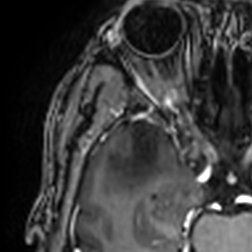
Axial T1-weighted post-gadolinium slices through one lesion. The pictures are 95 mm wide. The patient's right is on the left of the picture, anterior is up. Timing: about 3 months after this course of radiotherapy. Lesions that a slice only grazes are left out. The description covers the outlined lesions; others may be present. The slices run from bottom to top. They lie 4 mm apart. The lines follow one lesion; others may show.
Slice 1: the lesion has no outline here.
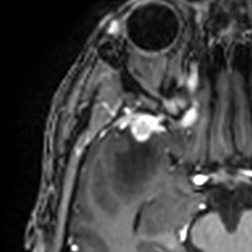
Slice 2: 15 × 10 mm.
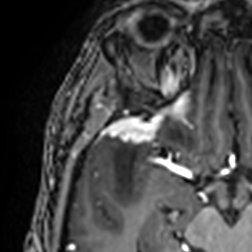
Slice 3: 19 × 12 mm.
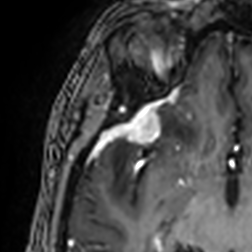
Slice 4: 21 × 12 mm.
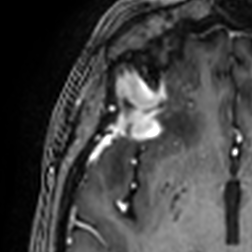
Slice 5: 29 × 23 mm.
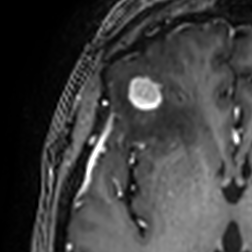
Slice 6: 15 × 13 mm.
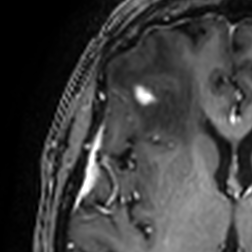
Slice 7: 10 × 7 mm.
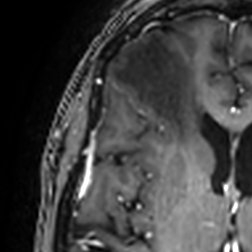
Slice 8: the lesion has no outline here.
Findings: There is a metastasis in the right frontotemporal region. It measures 29 × 23 mm in the axial plane and 26 mm in total height, with a volume of 3.8 mL.